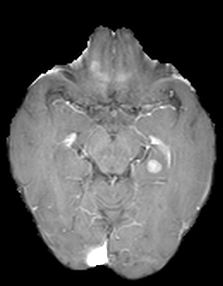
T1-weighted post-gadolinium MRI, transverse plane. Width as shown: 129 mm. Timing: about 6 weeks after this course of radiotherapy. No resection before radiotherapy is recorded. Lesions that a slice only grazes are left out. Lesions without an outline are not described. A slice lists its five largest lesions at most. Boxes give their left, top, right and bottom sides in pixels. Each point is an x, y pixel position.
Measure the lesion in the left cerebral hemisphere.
About 10 × 8 mm.
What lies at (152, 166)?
In the left cerebral hemisphere there is an enhancing nodule, 10 × 8 mm.
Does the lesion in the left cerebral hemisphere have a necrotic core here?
No necrotic core is outlined in it.